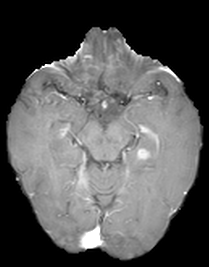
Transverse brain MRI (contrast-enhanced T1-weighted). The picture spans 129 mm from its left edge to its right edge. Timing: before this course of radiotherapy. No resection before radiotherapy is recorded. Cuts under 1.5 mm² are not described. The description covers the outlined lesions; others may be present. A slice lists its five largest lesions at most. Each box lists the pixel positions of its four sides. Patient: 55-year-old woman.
Findings: An enhancing nodule, 11 × 9 mm, lies in the left temporal lobe. Position: box left=136, top=148, right=152, bottom=162.
Impression: Enhancing metastasis in the left temporal lobe.